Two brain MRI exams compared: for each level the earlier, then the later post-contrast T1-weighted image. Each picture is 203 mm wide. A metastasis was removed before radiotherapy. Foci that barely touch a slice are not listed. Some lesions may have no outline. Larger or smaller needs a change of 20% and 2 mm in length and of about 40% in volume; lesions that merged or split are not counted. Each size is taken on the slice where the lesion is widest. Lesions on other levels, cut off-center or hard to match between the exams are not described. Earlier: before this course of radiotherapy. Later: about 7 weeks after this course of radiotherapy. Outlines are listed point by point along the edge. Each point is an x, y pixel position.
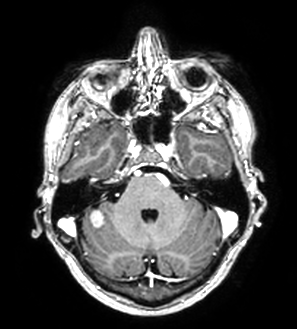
Level 1, earlier: enhancing tissue at the operated site in the right cerebellar hemisphere, 14 mm, outline 92,210 100,210 105,215 105,226 103,228 94,228 90,224 89,214.
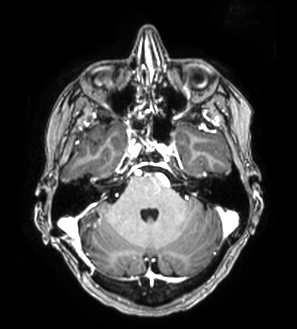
Level 1, later: the enhancing tissue at the operated site in the right cerebellar hemisphere measures 11 mm, previously 14 mm (volume 0.76 to 0.18 mL), outline 100,213 102,213 102,222 99,226 94,228 93,227 93,224 100,217.
Findings: Outlined metastases on the whole exam apart from tissue at the site of surgery: none earlier, none now. Their total volume went from 0 to 0 mL.